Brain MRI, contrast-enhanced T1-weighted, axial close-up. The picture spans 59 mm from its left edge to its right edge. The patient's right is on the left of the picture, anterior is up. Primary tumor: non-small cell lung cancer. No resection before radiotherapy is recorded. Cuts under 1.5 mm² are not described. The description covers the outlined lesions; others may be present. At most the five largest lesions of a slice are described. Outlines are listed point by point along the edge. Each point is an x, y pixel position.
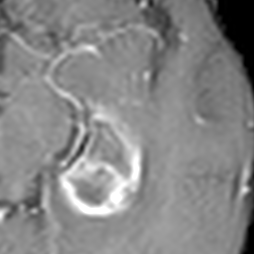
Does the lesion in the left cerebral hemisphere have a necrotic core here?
Yes, a necrotic core is outlined in it.
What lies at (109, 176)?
There is an enhancing metastasis in the left cerebral hemisphere, measuring 29 × 24 mm. It is partly non-enhancing, probably from necrosis.
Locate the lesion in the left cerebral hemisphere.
Outline (82, 96) (132, 114) (150, 139) (150, 189) (119, 219) (81, 218) (52, 189) (83, 140).